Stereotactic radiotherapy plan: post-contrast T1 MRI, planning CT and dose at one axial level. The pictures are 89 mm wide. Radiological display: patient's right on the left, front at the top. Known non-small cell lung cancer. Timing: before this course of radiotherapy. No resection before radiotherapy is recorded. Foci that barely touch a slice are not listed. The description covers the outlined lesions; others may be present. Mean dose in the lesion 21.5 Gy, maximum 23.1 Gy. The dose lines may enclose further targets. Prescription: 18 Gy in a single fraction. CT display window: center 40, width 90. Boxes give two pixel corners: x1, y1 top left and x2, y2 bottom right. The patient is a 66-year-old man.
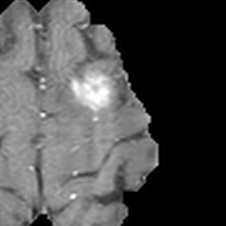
An enhancing lesion, 21 × 17 mm, lies in the left frontal lobe. Position: box x1=70 y1=70 x2=121 y2=111.
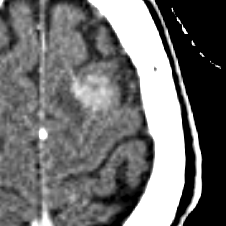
Planning CT at the same level.
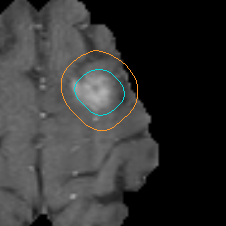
MRI with isodose lines: the cyan line is the prescription dose and the orange line half of it.
{"prescription line": "encloses most of the lesion on this slice", "covered by the prescription dose": "96% of the volume", "half-dose region": "32 × 30 mm"}